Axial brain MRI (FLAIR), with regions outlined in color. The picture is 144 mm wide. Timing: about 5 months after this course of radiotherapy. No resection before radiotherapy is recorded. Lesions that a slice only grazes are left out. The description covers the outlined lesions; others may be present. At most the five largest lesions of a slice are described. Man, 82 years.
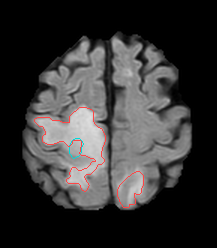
Cyan: tumor; red: FLAIR-bright signal (edema or treatment change).
A metastasis in the right frontoparietal region measures 13 × 8 mm. T2/FLAIR-bright signal around it, in keeping with edema, spans 58 × 41 mm.